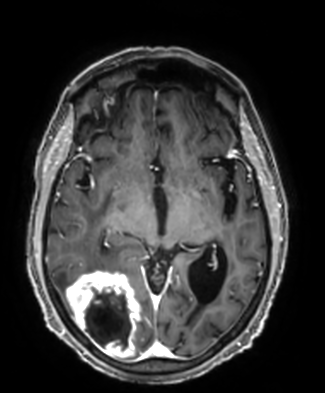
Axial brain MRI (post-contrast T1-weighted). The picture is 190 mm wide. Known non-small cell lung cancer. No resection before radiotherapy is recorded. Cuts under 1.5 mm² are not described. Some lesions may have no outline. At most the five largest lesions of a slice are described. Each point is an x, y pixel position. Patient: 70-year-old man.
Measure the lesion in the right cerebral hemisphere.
About 58 × 41 mm.
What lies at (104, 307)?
An enhancing mass, 58 × 41 mm, lies in the right cerebral hemisphere. It is ring-enhancing with central necrosis.